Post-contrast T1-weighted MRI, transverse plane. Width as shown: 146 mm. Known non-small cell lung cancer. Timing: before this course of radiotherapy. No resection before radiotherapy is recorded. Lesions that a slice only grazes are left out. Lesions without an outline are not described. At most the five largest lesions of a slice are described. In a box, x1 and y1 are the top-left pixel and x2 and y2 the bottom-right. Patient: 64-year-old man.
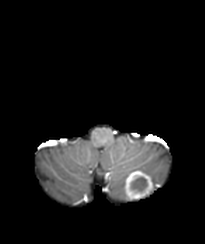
There is a centrally necrotic metastasis in the left cerebellar hemisphere, measuring 22 × 20 mm. It has a non-enhancing center. Location in the picture: box x1=124 y1=171 x2=154 y2=199.